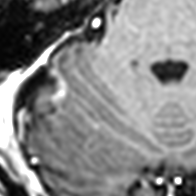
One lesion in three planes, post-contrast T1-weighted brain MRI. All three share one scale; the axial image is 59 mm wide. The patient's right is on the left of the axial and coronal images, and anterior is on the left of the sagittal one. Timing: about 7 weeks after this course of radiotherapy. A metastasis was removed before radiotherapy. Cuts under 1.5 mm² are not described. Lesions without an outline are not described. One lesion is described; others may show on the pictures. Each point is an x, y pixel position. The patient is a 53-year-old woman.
Axial: 11 × 6 mm, (63, 88).
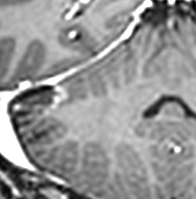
Coronal: 10 × 5 mm, (62, 94).
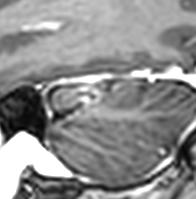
Sagittal: 9 × 7 mm, (87, 102).
{"lesion": "enhancing tissue at the operated site in the right cerebellar hemisphere", "size": "11 × 6 mm axial, 9 mm high, 0.18 mL"}